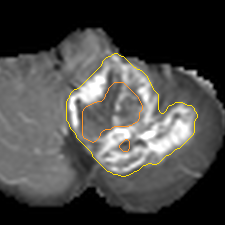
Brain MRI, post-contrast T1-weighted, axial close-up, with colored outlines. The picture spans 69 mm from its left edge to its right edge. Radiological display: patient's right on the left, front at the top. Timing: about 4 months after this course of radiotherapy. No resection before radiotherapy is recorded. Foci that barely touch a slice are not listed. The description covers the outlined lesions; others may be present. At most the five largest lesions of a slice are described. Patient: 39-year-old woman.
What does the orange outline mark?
The necrotic core, 21 × 16 mm.
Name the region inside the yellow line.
An enhancing mass in the left cerebellar hemisphere measures 40 × 37 mm. It is partly non-enhancing, probably from necrosis.